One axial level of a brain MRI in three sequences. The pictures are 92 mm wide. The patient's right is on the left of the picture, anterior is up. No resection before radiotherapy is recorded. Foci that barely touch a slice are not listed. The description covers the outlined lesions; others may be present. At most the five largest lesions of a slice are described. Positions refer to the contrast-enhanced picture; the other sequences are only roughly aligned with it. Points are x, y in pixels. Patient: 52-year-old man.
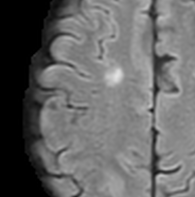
T2 FLAIR image.
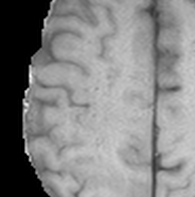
Unenhanced T1-weighted image.
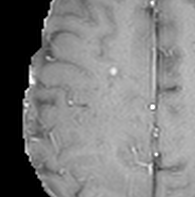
Post-contrast T1-weighted image.
- A poorly enhancing lesion, 6 × 6 mm, lies in the right frontal lobe. Bright T2/FLAIR signal (edema or treatment change) of 11 × 6 mm is outlined beside it. In the picture: (113, 71).